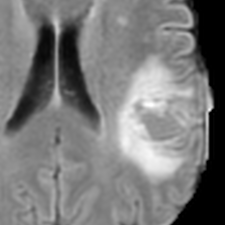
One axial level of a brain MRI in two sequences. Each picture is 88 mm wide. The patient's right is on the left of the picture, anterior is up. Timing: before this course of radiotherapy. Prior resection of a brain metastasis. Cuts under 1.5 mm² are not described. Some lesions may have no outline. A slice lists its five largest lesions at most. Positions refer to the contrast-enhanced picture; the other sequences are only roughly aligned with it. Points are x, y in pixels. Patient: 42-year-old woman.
T2 FLAIR image.
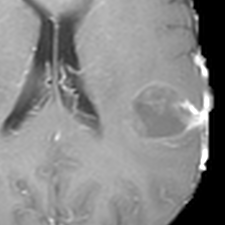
T1-weighted post-gadolinium image.
There is outlined tissue at the operated site in the left cerebral hemisphere, measuring 32 × 27 mm. Its center does not enhance. Surrounding edema measures 49 × 31 mm on this slice. In the picture: (159, 112).